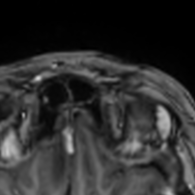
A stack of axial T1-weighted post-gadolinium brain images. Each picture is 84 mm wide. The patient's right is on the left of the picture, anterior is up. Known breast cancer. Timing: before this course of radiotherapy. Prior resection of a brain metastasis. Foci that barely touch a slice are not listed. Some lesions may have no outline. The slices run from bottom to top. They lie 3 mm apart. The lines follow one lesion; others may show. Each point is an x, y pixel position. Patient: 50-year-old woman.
Slice 1: the lesion has no outline here.
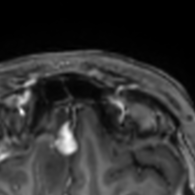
Slice 2: 13 × 11 mm, (64, 142).
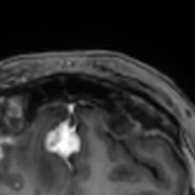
Slice 3: 16 × 16 mm, (62, 140).
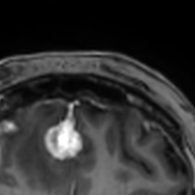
Slice 4: 18 × 17 mm, (62, 141).
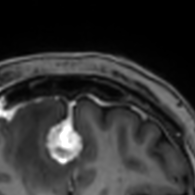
Slice 5: 20 × 17 mm, (63, 143).
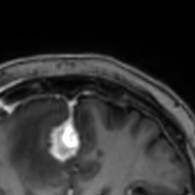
Slice 6: 19 × 14 mm, (64, 142).
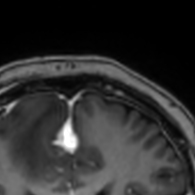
Slice 7: 14 × 11 mm, (65, 140).
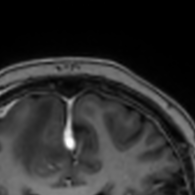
Slice 8: 10 × 5 mm, (69, 143).
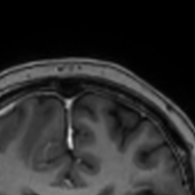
Slice 9: the lesion has no outline here.
There is an enhancing lesion in the paramedian frontal region. Overall size: 20 × 17 mm axially, 22 mm craniocaudally; volume 2.9 mL.